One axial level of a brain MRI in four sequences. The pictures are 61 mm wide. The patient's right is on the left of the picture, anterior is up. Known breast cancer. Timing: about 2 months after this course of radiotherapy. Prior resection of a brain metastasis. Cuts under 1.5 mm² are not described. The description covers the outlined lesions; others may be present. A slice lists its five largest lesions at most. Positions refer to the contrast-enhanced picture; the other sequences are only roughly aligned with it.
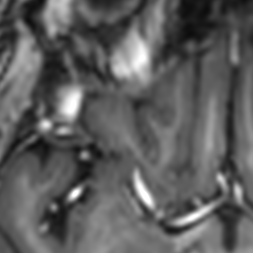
Contrast-enhanced T1-weighted image.
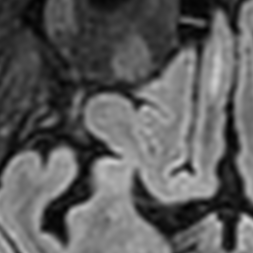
T2 FLAIR image.
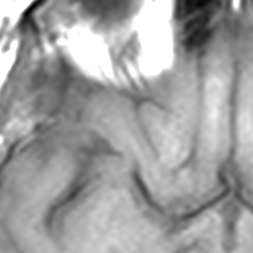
Unenhanced T1-weighted image.
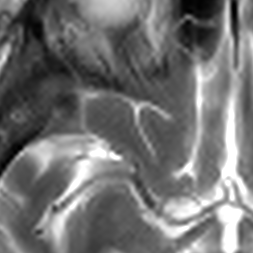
T2-weighted image.
- At the surface of the right frontal region there is an enhancing nodule, 8 × 7 mm. No surrounding edema is seen on this slice.
- An enhancing lesion in the paramedian frontal region measures 4 mm.